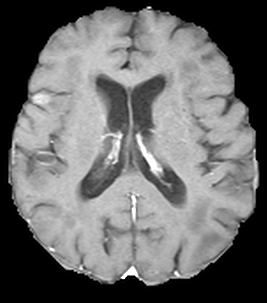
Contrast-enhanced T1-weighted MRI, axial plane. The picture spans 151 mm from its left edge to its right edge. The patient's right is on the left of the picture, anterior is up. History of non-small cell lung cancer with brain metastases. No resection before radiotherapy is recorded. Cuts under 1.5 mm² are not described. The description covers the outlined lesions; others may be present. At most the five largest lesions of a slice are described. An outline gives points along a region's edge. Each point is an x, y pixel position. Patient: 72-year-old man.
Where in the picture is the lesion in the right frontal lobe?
Outline 36,93 47,93 51,101 47,104 34,104 33,97.
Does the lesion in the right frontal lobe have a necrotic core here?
No necrotic core is outlined in it.